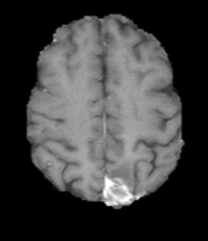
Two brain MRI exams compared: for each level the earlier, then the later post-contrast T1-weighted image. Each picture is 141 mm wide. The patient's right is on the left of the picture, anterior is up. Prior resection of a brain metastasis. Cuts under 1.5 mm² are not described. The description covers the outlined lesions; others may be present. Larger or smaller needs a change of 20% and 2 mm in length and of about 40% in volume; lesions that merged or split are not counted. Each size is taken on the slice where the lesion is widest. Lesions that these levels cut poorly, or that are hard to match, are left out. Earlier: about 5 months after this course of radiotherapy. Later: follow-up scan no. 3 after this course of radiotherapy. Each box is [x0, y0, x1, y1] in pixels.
Level 1, earlier: enhancing tissue at the operated site in the left parieto-occipital region, 32 mm, box [101, 176, 145, 209].
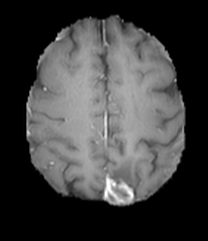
Level 1, later: the enhancing tissue at the site of surgery in the left parieto-occipital region measures 26 mm, previously 32 mm (volume 7.0 to 4.2 mL), box [104, 175, 134, 206].
Outlined metastases on the whole exam apart from tissue at the site of surgery: none earlier, none now. Their volume is 0 mL, previously 0 mL.